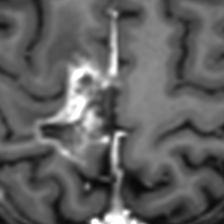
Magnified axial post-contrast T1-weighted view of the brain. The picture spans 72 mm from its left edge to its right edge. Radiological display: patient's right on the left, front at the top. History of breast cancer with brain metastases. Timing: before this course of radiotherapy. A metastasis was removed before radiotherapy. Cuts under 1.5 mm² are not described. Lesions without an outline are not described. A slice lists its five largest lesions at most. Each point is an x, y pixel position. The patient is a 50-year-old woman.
Findings: Over the right frontoparietal region there is enhancing tissue at the operated site, 35 × 23 mm. Its center does not enhance. In the picture: (69, 131).
Impression: Enhancing tissue at the operated site over the right frontoparietal region.